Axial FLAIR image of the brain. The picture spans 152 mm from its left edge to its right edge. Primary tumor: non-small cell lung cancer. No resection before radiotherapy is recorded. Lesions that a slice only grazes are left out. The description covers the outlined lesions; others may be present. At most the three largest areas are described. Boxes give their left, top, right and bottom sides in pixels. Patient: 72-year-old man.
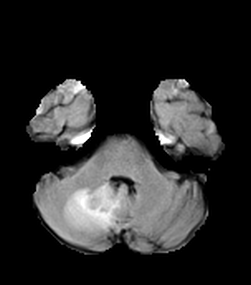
Edema of 36 × 30 mm surrounds a 12 × 11 mm lesion in the right cerebellar hemisphere. Extent of the bright signal: box left=64, top=184, right=121, bottom=233.